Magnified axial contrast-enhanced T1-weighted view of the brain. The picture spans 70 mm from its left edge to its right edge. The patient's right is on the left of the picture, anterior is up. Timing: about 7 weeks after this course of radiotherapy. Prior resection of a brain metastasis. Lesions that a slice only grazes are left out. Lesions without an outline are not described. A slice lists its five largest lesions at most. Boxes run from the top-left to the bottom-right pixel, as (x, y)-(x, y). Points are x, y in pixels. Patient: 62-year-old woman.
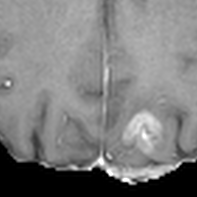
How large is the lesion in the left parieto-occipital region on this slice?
About 22 × 20 mm.
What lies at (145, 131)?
In the left parieto-occipital region there is enhancing tissue at the site of surgery, 22 × 20 mm. Its center does not enhance.
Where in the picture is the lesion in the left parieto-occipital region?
Box (120, 109)-(176, 162).